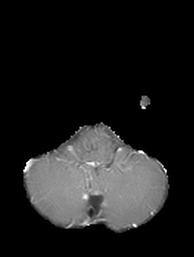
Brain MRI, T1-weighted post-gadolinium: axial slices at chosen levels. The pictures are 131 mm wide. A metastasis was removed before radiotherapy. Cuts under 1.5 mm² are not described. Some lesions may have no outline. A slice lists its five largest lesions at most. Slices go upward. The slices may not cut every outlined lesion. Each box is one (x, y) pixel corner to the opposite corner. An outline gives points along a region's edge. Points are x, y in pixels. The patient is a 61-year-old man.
Slice 1: Enhancing lesion in the right medial cerebellum, 6 × 6 mm, box (81, 193) to (89, 201); poorly enhancing lesion in the cerebellum near the midline, 3 mm, box (103, 203) to (106, 206).
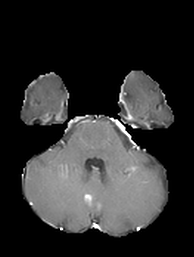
Slice 2: Enhancing lesion in the right medial cerebellum, 10 × 7 mm, box (84, 193) to (93, 206); poorly enhancing lesion in the cerebellum near the midline, 5 × 4 mm, box (97, 202) to (102, 209).
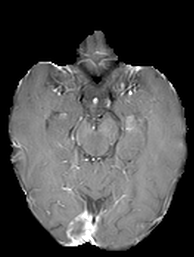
Slice 3: Enhancing tissue at the operated site near the tentorium on the right, 24 × 19 mm, box (65, 212) to (93, 244).
Findings: Number of metastases: three; total tumor volume 0.54 mL. The largest by volume lies in the right medial cerebellum and measures 10 × 7 mm. Outlined tissue at the operated site near the tentorium on the right measures 24 × 19 mm.
Impression: Multiple brain metastases.